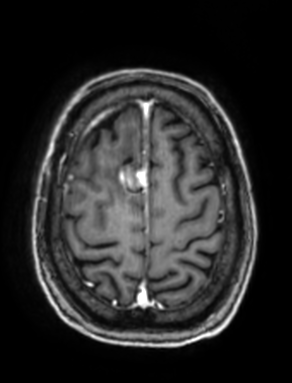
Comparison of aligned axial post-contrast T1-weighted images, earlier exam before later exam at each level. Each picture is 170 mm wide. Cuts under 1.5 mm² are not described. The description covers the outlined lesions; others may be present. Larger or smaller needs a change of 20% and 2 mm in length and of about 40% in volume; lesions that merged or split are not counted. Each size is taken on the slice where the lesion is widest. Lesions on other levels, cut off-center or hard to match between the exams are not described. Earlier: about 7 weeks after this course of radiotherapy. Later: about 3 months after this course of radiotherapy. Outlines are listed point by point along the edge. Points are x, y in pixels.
Level 1, earlier: lesion in the right frontal lobe, 29 mm, faint, outline 118,155 135,159 146,169 146,187 131,202 119,199 105,183 108,169.
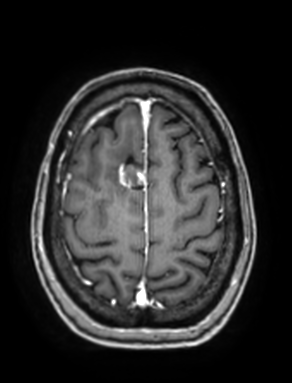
Level 1, later: the lesion in the right frontal lobe decreased from 29 to 21 mm (volume 7.7 to 1.6 mL), outline 122,163 126,166 133,164 144,174 146,187 143,192 135,194 120,183 120,166.
{"changes": "one smaller"}